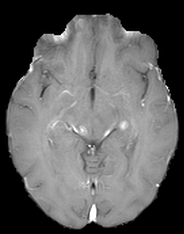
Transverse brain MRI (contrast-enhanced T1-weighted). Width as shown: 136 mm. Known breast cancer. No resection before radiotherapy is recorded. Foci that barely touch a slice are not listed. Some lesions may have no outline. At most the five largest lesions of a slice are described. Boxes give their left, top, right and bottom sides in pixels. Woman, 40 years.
A metastasis on the right measures 7 × 5 mm. Location in the picture: box left=79, top=125, right=88, bottom=133. There is a poorly enhancing lesion near the midline, measuring 3 mm. Position: box left=95, top=119, right=99, bottom=123. An enhancing nodule, 9 × 8 mm, lies in the left cerebral hemisphere. Location in the picture: box left=119, top=120, right=130, bottom=130.